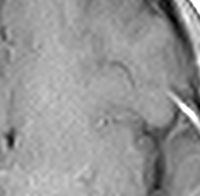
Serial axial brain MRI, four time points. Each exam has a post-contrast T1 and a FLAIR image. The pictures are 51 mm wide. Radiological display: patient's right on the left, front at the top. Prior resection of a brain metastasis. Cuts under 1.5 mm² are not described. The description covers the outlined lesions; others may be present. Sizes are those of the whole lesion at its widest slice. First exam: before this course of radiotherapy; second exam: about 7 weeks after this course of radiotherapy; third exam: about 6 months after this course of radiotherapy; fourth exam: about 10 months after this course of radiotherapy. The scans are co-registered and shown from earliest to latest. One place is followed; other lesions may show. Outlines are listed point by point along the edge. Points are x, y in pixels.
First exam: no lesion outlined at this place.
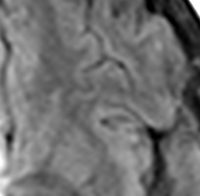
First exam, FLAIR image.
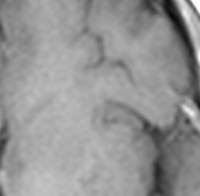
Second exam: no lesion outlined at this place.
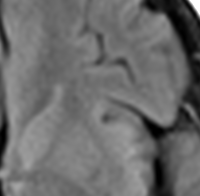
Second exam, FLAIR image.
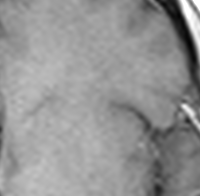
Third exam: no lesion outlined at this place.
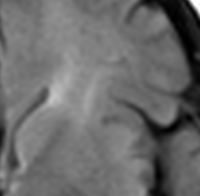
Third exam, FLAIR image.
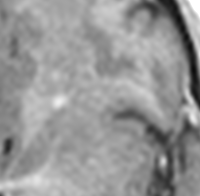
Fourth exam: 6 × 5 mm, 0.09 mL, faint, outline 55,91 63,91 70,98 59,113 50,111 44,104.
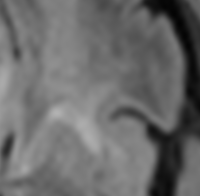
Fourth exam, FLAIR: edema 15 × 7 mm at this level, 1.3 mL in all.
A metastasis in the left cerebral hemisphere is followed. On the second exam, it has no outline yet. On the third exam, it has no outline yet. On the fourth exam, it was not there before and measures 6 mm.